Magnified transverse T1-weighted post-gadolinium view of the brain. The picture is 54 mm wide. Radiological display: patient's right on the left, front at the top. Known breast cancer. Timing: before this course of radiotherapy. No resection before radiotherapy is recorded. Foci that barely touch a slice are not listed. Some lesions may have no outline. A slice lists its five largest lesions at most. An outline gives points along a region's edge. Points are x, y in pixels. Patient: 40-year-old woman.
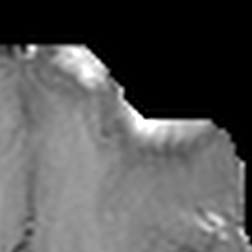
An enhancing metastasis, 14 × 7 mm, lies in the left frontal lobe. In the picture: outline 64,43 80,44 103,62 109,72 104,92 88,92 54,63 53,56.